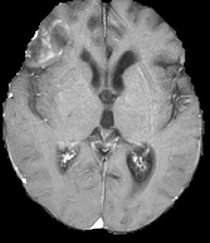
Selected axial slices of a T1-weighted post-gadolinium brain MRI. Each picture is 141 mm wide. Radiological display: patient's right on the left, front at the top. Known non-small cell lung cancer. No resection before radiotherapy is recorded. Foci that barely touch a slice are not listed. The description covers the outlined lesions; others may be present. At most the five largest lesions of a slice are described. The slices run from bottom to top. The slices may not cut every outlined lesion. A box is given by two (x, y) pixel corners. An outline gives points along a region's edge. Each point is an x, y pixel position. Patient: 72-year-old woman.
Slice 1: Poorly enhancing lesion in the right frontal lobe, 40 × 23 mm, box (25, 18)-(69, 67).
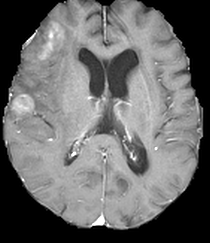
Slice 2: Enhancing mass in the right frontoparietal region, 17 × 15 mm, box (12, 92)-(36, 115); poorly enhancing lesion in the right frontal lobe, 33 × 21 mm, box (22, 19)-(64, 60); lesion in the left parieto-occipital region, 11 × 10 mm, box (115, 177)-(130, 193).
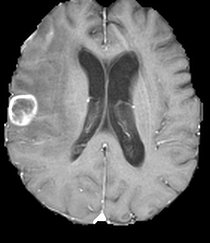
Slice 3: Metastasis in the right frontoparietal region, 25 × 20 mm, box (7, 94)-(39, 127); poorly enhancing lesion in the right frontal lobe, 33 × 15 mm, box (22, 16)-(55, 57).
Findings: Number of metastases: three; total tumor volume 21 mL. The largest by volume lies in the right frontal lobe and measures 40 × 23 mm.
Impression: Multiple brain metastases.